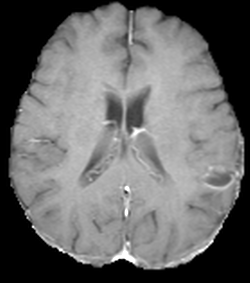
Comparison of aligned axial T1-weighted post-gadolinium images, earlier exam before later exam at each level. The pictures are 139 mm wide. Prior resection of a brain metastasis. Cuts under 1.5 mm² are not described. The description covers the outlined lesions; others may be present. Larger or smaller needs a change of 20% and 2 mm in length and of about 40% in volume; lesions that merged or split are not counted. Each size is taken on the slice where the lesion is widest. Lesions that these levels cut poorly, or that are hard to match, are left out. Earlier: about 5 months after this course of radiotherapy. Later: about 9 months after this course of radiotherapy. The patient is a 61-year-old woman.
Level 1, earlier: enhancing tissue at the site of surgery in the left temporoparietal region, 20 mm.
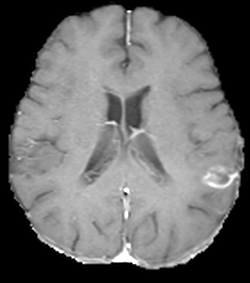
Level 1, later: the enhancing tissue at the operated site in the left temporoparietal region has a volume of 1.9 mL, previously 1.3 mL.
Findings: Lesions described: one.